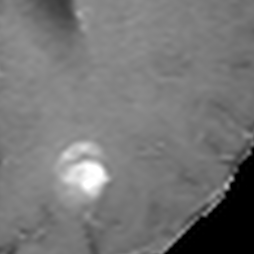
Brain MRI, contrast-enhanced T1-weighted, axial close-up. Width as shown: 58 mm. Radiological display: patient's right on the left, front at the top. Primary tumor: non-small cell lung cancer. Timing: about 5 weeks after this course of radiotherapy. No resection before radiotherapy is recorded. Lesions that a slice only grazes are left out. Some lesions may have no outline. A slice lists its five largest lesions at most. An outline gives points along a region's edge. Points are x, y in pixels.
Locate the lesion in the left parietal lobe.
Outline 79,138 92,138 102,147 112,167 112,184 91,206 74,212 59,201 51,166 61,146.
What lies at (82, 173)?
A metastatic lesion in the left parietal lobe measures 17 × 14 mm.